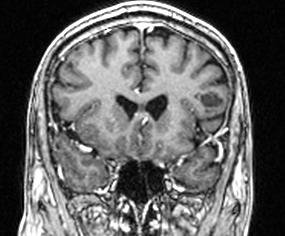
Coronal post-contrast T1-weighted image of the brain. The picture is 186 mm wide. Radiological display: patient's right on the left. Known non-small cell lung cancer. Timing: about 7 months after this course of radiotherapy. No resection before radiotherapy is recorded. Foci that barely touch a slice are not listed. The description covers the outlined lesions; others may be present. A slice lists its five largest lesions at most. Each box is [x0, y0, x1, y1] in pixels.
- There is a largely necrotic lesion in the left frontal lobe, measuring 13 × 10 mm. Position: box [200, 94, 219, 109].